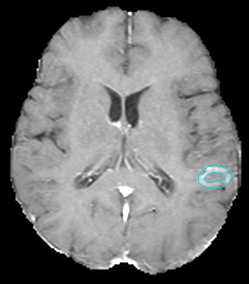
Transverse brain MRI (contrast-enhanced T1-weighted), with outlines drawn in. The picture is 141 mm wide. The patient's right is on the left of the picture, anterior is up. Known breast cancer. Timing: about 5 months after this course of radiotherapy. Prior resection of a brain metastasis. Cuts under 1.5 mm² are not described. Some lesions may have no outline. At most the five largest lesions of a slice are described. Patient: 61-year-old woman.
Cyan: tumor.
Enhancing tissue at the site of surgery, 19 × 13 mm, lies in the left temporoparietal region.